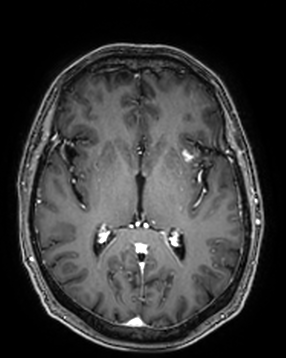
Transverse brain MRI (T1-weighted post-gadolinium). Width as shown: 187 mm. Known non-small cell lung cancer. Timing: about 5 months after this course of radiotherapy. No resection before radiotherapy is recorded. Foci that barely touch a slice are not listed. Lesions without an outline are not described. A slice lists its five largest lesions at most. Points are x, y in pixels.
- A metastasis, 12 × 8 mm, lies in the left subinsular region. Location in the picture: (188, 157).